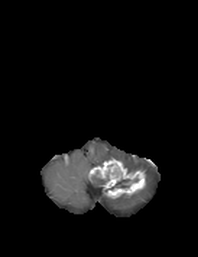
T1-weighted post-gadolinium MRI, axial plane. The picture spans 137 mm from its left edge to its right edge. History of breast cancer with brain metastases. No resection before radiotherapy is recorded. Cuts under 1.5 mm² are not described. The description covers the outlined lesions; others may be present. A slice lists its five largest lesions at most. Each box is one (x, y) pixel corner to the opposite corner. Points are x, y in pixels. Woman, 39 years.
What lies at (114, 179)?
An enhancing metastasis, 41 × 28 mm, lies in the left cerebellar hemisphere. It is partly non-enhancing, probably from necrosis.
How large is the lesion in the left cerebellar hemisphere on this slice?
About 41 × 28 mm.
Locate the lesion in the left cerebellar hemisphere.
Box (88, 159) to (146, 200).